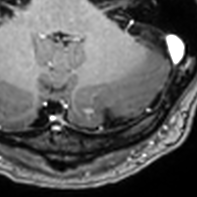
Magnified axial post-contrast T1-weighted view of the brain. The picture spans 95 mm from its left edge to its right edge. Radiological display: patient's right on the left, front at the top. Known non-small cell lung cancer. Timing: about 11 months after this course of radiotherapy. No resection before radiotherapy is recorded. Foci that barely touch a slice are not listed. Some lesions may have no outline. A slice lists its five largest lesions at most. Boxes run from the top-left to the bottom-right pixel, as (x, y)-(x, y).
{"lesion 1": "poorly enhancing lesion in the left cerebellar hemisphere, 7 × 6 mm; box (82, 107)-(96, 119)"}